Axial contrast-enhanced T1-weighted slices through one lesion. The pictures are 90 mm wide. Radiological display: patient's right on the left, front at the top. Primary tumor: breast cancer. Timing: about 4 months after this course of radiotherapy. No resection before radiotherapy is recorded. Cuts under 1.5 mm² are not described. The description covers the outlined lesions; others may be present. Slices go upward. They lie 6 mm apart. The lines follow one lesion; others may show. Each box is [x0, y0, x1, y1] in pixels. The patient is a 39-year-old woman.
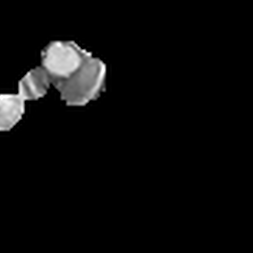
Slice 1: the lesion has no outline here.
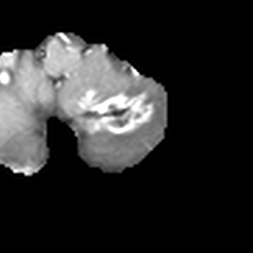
Slice 2: 28 × 17 mm, box [75, 89, 153, 134].
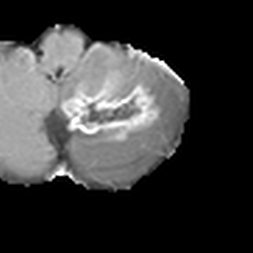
Slice 3: 35 × 26 mm, with a necrotic core, box [61, 69, 159, 142].
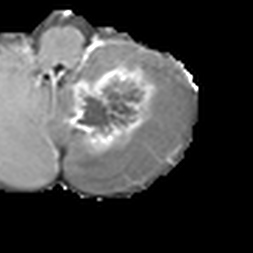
Slice 4: 36 × 29 mm, with a necrotic core, box [63, 61, 156, 153].
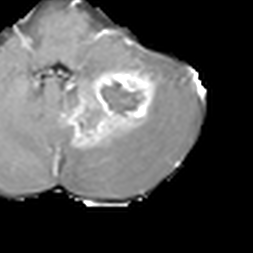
Slice 5: 40 × 26 mm, with a necrotic core, box [58, 64, 159, 151].
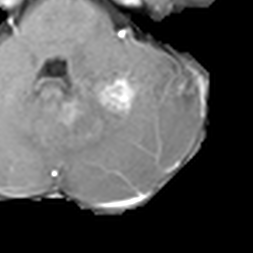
Slice 6: 31 × 16 mm in two parts, parts at box [61, 100, 80, 125] and box [94, 72, 141, 117].
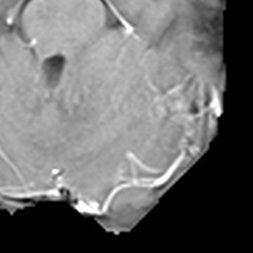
Slice 7: the lesion has no outline here.
- The images show an enhancing metastasis in the left cerebellar hemisphere.
- It measures 40 × 26 mm in the axial plane and 32 mm in total height, with a volume of 16 mL.
- The non-enhancing core makes up 16% of its volume.